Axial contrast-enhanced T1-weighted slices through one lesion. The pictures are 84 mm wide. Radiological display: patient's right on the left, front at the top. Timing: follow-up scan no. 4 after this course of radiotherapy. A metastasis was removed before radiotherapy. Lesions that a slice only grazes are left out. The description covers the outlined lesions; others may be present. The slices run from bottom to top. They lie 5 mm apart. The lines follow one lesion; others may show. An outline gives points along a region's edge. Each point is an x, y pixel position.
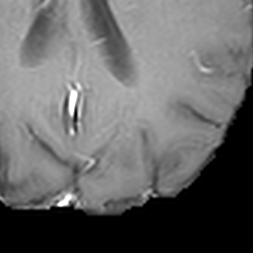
Slice 1: the lesion has no outline here.
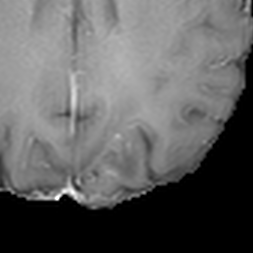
Slice 2: 20 × 16 mm, faint, outline 115,134 143,147 143,170 146,177 143,188 123,185 98,166 99,158.
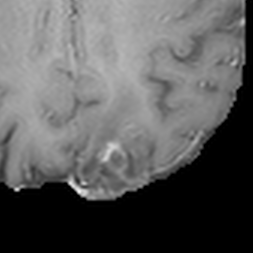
Slice 3: 18 × 11 mm, faint, outline 109,140 118,140 130,146 137,153 138,162 143,168 143,176 140,179 129,182 117,176 95,157 96,152.
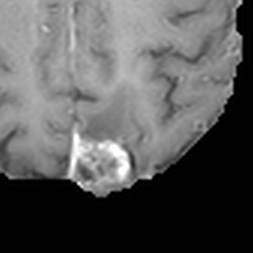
Slice 4: 26 × 20 mm, outline 76,122 96,139 112,140 128,153 131,176 125,182 87,189 68,178 68,132.
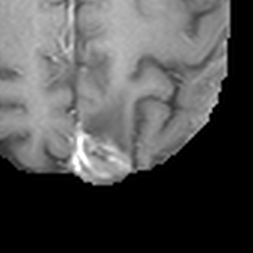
Slice 5: 23 × 16 mm, outline 78,124 90,136 101,140 110,138 119,149 127,152 131,156 131,170 125,176 97,183 87,182 72,171 68,160 74,149.
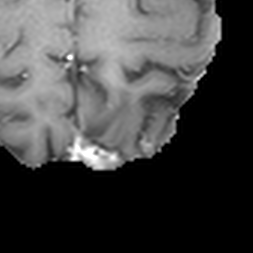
Slice 6: 19 × 10 mm, outline 76,137 115,152 122,164 116,170 96,171 81,162 72,161 68,148.
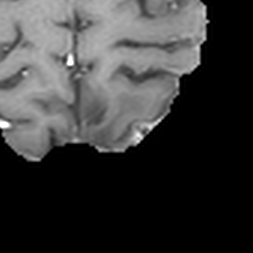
Slice 7: the lesion has no outline here.
Findings: The images show enhancing tissue at the site of surgery in the left parieto-occipital region. It measures 26 × 20 mm in the axial plane and 26 mm in total height, with a volume of 5.1 mL.